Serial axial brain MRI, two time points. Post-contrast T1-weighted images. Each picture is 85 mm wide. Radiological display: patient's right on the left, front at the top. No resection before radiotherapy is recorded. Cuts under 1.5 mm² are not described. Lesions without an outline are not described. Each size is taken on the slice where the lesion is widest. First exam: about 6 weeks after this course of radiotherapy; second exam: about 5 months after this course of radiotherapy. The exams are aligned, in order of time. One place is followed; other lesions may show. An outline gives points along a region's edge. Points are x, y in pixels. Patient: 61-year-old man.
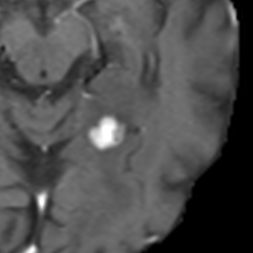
First exam: 15 × 14 mm, 1.8 mL, outline 104,114 114,115 127,126 126,138 111,151 97,150 88,137 89,129.
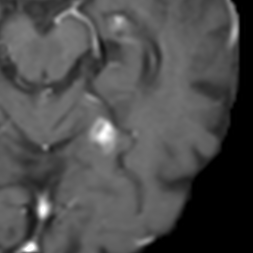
Second exam: 14 × 11 mm, 1.1 mL, outline 96,116 111,121 118,131 118,146 111,153 100,153 85,137 89,123.
- The images follow a metastasis near the tentorium on the left.
- On the second exam, it measures 14 mm against 15 mm before (volume 1.8 to 1.1 mL).